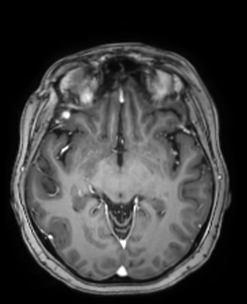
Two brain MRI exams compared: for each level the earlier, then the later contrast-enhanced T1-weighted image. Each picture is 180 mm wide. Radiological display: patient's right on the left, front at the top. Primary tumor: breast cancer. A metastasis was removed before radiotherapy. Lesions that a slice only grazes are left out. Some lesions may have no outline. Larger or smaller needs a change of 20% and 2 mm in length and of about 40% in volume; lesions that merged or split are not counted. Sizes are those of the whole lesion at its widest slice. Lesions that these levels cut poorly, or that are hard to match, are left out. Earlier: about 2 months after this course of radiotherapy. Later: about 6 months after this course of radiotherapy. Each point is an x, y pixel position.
Level 1, earlier: lesion at the surface of the right frontal region, 9 mm, (65, 115).
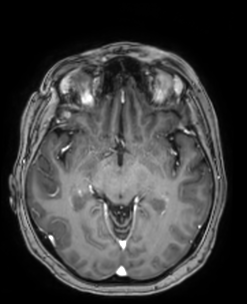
Level 1, later: the lesion at the surface of the right frontal region measures 9 mm, previously 9 mm (volume 0.18 to 0.14 mL), (63, 114).
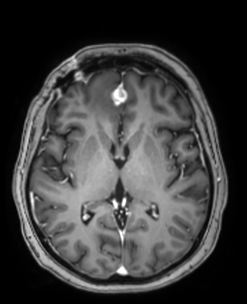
Level 2, earlier: lesion in the paramedian frontal region, 19 mm, (119, 95).
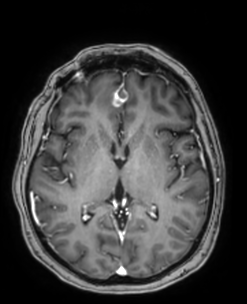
Level 2, later: the lesion in the paramedian frontal region measures 20 mm, previously 19 mm (volume 2.3 to 2.1 mL), (120, 96).
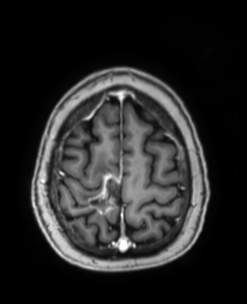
Level 3, earlier: enhancing tissue at the operated site in the right frontoparietal region, 34 mm, (102, 202).
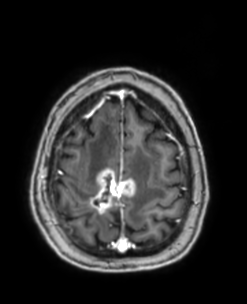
Level 3, later: the enhancing tissue at the operated site in the right frontoparietal region is larger: 44 mm, previously 34 mm (volume 3.8 to 16 mL), (109, 193).
{"outlined metastases apart from tissue at the site of surgery": "2 earlier, 2 later", "their volume": "2.4 to 2.2 mL", "changes": "one larger"}